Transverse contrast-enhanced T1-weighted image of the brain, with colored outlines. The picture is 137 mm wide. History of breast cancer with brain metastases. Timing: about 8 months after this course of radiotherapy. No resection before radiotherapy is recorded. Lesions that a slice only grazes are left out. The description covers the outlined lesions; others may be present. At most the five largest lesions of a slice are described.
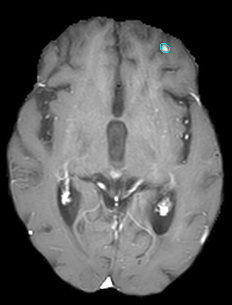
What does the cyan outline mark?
There is an enhancing lesion at the surface of the left frontal lobe, measuring 6 × 4 mm.